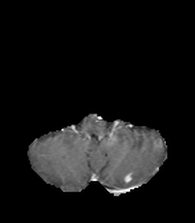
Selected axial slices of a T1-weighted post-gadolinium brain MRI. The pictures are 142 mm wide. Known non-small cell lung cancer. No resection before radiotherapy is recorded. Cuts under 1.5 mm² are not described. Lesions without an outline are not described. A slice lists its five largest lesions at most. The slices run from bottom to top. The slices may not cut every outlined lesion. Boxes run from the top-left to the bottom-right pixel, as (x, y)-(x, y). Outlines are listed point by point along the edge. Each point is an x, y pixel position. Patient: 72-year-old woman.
Slice 1: Enhancing nodule in the left cerebellar hemisphere, 9 × 7 mm, outline (129, 173) (132, 173) (131, 175) (133, 177) (132, 181) (129, 183) (123, 182) (123, 176) (127, 175).
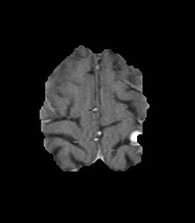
Slice 2: Enhancing metastasis in the left frontoparietal region, 12 × 10 mm, outline (135, 130) (141, 131) (141, 134) (137, 137) (138, 145) (131, 145) (129, 143) (129, 136) (130, 133).
Number of metastases: two; total tumor volume 0.79 mL. The largest by volume, 12 × 10 mm, is in the left frontoparietal region. Supratentorial: one; infratentorial: one.